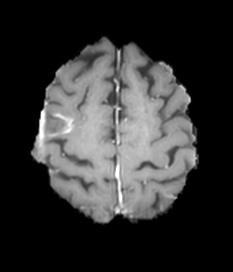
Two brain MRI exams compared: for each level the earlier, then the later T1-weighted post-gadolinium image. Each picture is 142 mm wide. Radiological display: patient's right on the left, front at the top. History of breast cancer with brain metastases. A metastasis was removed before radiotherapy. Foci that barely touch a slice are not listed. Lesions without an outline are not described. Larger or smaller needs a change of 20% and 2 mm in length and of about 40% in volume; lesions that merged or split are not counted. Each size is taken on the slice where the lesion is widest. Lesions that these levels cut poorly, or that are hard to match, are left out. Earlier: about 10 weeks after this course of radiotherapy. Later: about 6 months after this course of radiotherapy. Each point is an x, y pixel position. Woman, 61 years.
Level 1, earlier: enhancing tissue at the site of surgery over the right frontoparietal region, 24 mm, (71, 124).
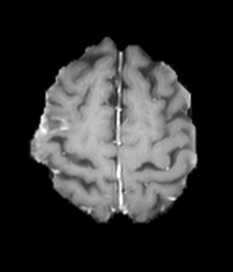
Level 1, later: the enhancing tissue at the site of surgery over the right frontoparietal region has a volume of 1.7 mL, previously 3.5 mL, (65, 125).
Outlined metastases on the whole exam apart from tissue at the site of surgery: none earlier, none now. Their total volume went from 0 to 0 mL.